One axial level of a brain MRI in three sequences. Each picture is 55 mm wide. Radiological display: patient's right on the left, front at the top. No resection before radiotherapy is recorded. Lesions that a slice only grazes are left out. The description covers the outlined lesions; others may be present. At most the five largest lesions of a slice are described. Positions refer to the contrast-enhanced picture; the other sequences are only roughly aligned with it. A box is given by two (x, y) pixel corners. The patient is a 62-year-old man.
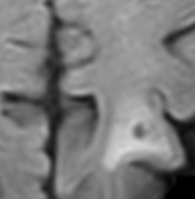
T2 FLAIR image.
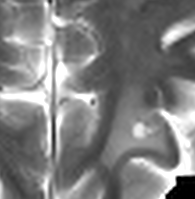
T2-weighted image.
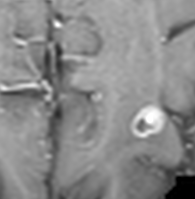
T1-weighted post-gadolinium image.
- There is an enhancing metastasis in the left parietal lobe, measuring 12 × 9 mm. It has a non-enhancing center. Bright T2/FLAIR signal (edema or treatment change) of 22 × 17 mm surrounds it. Location in the picture: box (130, 105)-(165, 141).